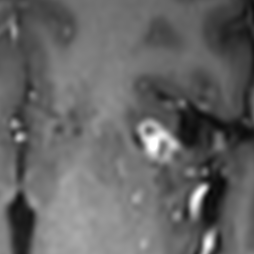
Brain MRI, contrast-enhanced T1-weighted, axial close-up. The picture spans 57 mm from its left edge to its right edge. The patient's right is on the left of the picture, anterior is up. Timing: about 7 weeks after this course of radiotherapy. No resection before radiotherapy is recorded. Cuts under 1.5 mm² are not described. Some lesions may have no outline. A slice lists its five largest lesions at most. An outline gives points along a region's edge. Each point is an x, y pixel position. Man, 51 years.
{"lesion 1": "enhancing metastasis in the left subinsular region, 12 × 8 mm; outline (145, 118) (159, 120) (180, 141) (181, 147) (170, 163) (161, 163) (147, 155) (144, 143) (136, 133) (137, 124)"}